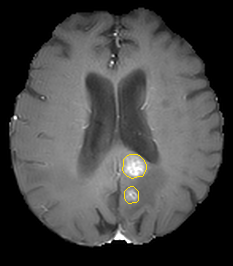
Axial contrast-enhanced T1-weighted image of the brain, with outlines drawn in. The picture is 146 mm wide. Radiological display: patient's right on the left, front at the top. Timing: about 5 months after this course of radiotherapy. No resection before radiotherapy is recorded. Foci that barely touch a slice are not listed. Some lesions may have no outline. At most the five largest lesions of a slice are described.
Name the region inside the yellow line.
In the left cerebral hemisphere there is a metastasis, 16 × 15 mm. An enhancing metastasis, 11 × 10 mm, lies in the left parietal lobe.